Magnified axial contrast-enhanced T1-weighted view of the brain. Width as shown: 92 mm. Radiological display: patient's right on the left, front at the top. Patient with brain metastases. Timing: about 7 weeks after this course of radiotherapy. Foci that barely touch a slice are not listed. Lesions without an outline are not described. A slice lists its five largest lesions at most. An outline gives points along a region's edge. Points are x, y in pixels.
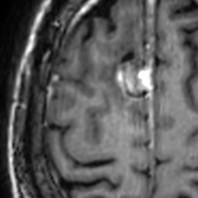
- A faint lesion, 28 × 24 mm, lies in the right frontal lobe. Position: outline 119,48 136,52 151,69 150,92 133,108 115,105 99,84 106,59.